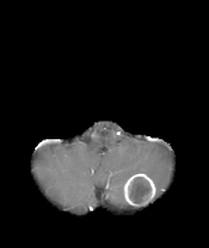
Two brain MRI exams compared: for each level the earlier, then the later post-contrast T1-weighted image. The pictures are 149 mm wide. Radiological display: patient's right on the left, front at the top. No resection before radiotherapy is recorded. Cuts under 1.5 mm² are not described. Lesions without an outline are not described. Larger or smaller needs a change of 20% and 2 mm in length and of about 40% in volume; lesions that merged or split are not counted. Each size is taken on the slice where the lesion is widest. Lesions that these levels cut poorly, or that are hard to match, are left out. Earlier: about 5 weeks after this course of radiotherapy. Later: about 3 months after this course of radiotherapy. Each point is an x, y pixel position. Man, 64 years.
Level 1, earlier: lesion in the left cerebellar hemisphere, 26 mm, (139, 189).
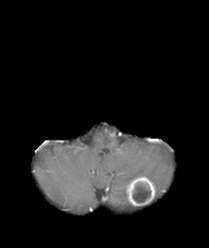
Level 1, later: the lesion in the left cerebellar hemisphere measures 24 mm, previously 26 mm (volume 7.4 to 5.3 mL), (140, 191).
{"outlined metastases": "1 earlier, 1 later", "their volume": "7.4 to 5.3 mL"}